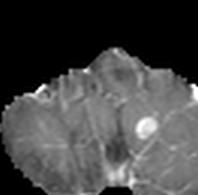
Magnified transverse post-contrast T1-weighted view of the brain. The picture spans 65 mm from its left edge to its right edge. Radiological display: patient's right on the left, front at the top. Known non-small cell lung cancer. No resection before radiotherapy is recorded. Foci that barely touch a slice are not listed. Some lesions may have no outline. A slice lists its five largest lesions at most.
An enhancing lesion in the left medial cerebellum measures 10 × 9 mm.